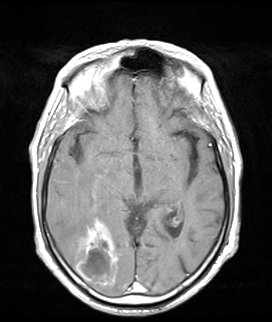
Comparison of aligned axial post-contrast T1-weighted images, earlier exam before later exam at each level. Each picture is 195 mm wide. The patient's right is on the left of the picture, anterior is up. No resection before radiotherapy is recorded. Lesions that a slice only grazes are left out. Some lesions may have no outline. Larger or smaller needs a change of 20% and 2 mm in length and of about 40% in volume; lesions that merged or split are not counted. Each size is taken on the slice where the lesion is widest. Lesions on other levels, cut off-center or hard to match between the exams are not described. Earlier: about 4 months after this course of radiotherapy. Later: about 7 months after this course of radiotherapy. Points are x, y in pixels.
Level 1, earlier: lesion in the right cerebral hemisphere, 52 mm, (95, 259).
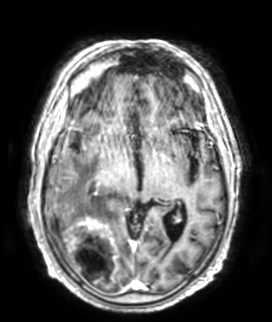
Level 1, later: the lesion in the right cerebral hemisphere measures 58 mm against 52 mm before (volume 36 to 43 mL), (90, 245).
Findings: Lesions described: one.